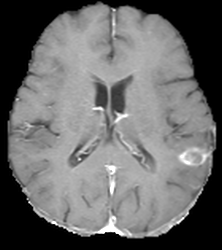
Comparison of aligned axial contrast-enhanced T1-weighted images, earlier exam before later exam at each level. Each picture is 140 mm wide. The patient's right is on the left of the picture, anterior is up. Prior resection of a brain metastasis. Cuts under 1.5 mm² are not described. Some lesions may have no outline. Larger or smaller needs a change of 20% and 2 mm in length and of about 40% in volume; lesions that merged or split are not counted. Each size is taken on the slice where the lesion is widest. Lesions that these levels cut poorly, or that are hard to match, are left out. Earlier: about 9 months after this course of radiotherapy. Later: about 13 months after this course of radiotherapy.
Level 1, earlier: enhancing tissue at the site of surgery in the left temporoparietal region, 21 mm.
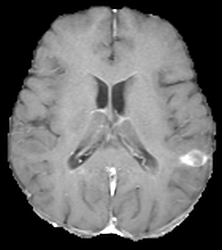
Level 1, later: the enhancing tissue at the site of surgery in the left temporoparietal region measures 21 mm, previously 21 mm (volume 1.9 to 1.6 mL).
Findings: Lesions described: one.